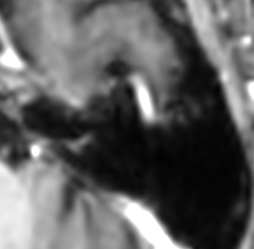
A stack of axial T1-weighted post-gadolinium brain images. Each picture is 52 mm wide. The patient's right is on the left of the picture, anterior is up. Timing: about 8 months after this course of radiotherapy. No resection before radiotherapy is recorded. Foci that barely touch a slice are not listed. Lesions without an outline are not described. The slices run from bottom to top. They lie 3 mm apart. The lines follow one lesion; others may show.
Slice 1: the lesion has no outline here.
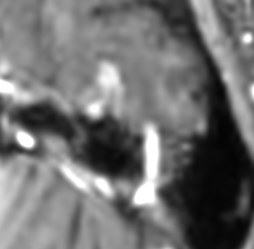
Slice 2: 11 × 9 mm.
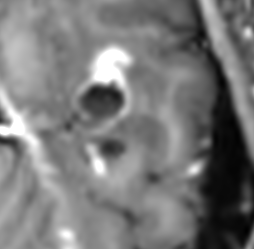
Slice 3: 19 × 14 mm, with a necrotic core.
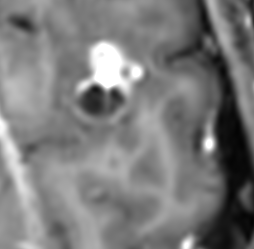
Slice 4: 18 × 13 mm, with a necrotic core.
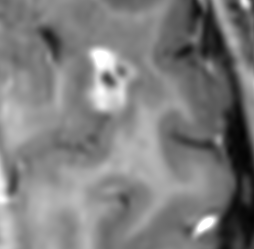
Slice 5: 15 × 14 mm.
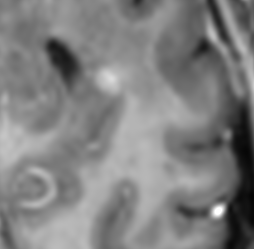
Slice 6: 6 × 6 mm.
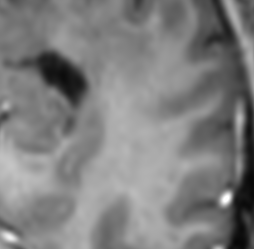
Slice 7: the lesion has no outline here.
Findings: There is an enhancing lesion in the left temporal lobe. Overall size: 19 × 14 mm axially, 16 mm craniocaudally; volume 1.6 mL. About 18% of the lesion is necrotic.